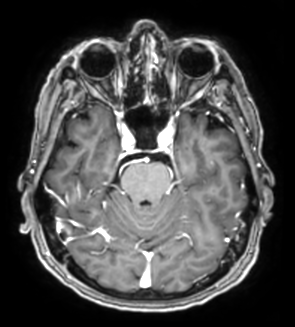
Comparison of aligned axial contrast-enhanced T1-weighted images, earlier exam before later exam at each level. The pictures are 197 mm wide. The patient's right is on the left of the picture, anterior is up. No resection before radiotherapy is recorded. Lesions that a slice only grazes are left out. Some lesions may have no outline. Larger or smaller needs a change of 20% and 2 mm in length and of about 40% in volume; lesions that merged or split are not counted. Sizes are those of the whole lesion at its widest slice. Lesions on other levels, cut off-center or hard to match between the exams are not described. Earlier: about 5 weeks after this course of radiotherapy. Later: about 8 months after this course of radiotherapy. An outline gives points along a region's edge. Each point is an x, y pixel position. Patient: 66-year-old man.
Level 1, earlier: no lesion outlined.
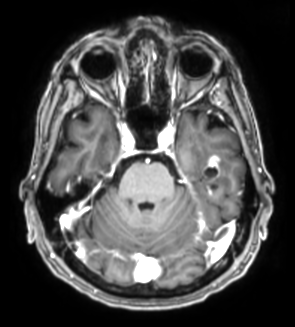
Level 1, later: the lesion in the left temporal lobe has newly appeared (19 mm), outline 209,154 218,154 221,157 221,176 214,181 205,180 201,172.
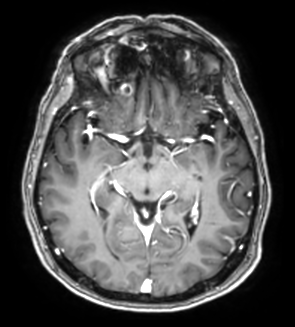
Level 2, earlier: lesion in the right frontal lobe, 11 mm, outline 124,83 130,83 132,85 135,90 133,96 124,97 121,94 119,89 121,85.
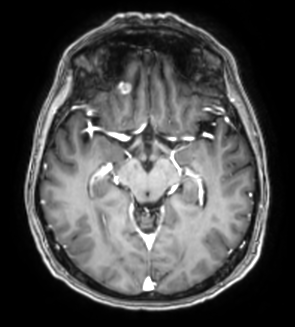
Level 2, later: the lesion in the right frontal lobe is about the same size (11 and 12 mm), outline 121,80 130,82 133,85 133,91 127,95 123,95 119,92 116,89 116,84.
Outlined metastases on the whole exam: one earlier, two now. Their volume is 2.1 mL, previously 0.40 mL. Among the lesions described: one stable and one new.